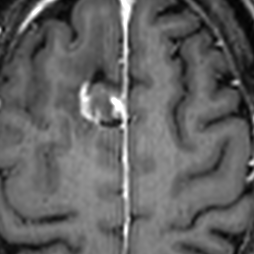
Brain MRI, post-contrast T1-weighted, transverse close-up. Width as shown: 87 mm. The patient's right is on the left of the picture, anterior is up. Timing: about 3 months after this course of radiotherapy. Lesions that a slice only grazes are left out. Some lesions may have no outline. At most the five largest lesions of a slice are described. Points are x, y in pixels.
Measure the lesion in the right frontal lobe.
About 21 × 14 mm.
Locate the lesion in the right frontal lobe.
(98, 104).